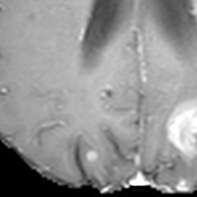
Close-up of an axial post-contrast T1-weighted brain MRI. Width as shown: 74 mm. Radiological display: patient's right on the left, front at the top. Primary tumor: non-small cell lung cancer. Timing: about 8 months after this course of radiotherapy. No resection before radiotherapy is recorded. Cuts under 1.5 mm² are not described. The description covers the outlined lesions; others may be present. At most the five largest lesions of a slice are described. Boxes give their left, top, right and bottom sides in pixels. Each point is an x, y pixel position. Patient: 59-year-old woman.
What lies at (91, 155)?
There is an enhancing nodule in the right parieto-occipital region, measuring 5 mm.
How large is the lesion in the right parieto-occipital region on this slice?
About 5 mm.
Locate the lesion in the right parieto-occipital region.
Box left=87, top=151, right=98, bottom=162.